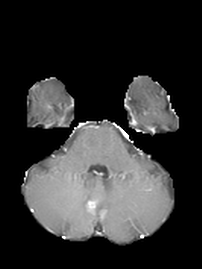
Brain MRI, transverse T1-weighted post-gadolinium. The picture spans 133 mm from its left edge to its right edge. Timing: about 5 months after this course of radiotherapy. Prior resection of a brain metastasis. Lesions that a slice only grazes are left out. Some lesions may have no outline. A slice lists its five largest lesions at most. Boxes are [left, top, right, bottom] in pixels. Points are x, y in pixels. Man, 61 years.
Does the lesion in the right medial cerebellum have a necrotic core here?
No necrotic core is outlined in it.
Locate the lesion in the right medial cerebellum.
Box [85, 199, 99, 216].
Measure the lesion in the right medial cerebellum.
About 12 × 10 mm.